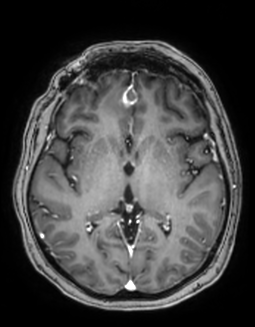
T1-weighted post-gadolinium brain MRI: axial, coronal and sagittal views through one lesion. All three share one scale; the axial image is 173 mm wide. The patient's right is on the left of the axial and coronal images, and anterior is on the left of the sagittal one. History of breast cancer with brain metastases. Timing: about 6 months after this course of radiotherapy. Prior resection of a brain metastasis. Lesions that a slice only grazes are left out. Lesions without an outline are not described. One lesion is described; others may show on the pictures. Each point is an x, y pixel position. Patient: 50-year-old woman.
Axial: 18 × 14 mm, (130, 97).
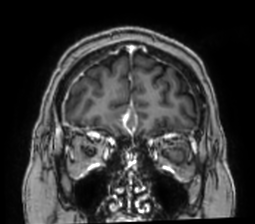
Coronal: 21 × 13 mm, (129, 118).
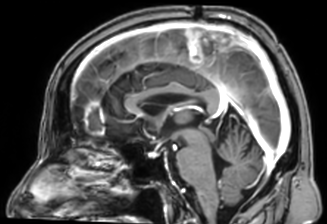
Sagittal: 23 × 19 mm, (95, 118).
There is a metastasis in the paramedian frontal region. It measures 18 × 14 mm in the axial plane and 20 mm in total height, with a volume of 2.1 mL. The non-enhancing core makes up 11% of its volume.